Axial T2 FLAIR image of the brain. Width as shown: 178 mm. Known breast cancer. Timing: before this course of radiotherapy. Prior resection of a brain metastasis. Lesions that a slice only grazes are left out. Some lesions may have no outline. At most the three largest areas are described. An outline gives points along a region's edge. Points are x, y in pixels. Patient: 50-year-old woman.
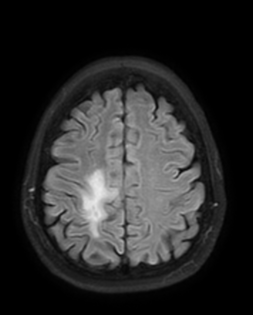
Bright signal of 49 × 27 mm, edema or treatment change, lies around the site of surgery over the right frontoparietal region. Extent of the bright signal: outline 97,169 104,171 106,183 110,187 118,189 118,196 104,203 107,217 98,226 99,237 95,238 89,229 89,224 81,216 80,191 86,188 85,178, leaving out outline 107,191 112,191 113,195 108,196.